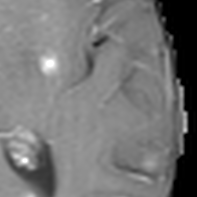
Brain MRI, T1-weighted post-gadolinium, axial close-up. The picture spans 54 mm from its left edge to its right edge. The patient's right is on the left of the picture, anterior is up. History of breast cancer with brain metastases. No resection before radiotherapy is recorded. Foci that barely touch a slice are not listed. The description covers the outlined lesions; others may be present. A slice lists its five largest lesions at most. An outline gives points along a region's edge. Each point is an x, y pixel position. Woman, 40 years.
- A metastasis, 6 × 6 mm, lies in the left subinsular region. In the picture: outline 44,53 55,53 60,61 60,67 48,74 39,67.
- A poorly enhancing lesion, 5 × 4 mm, lies in the left temporal lobe. Position: outline 149,155 157,155 159,158 158,169 153,173 144,168 144,160.